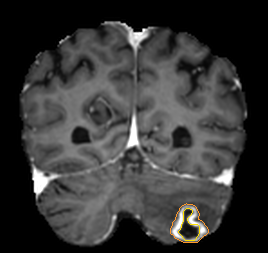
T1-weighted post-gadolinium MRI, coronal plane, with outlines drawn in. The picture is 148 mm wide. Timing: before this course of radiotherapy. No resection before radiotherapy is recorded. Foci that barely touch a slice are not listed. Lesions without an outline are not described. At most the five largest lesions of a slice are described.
Orange: tumor; yellow: necrotic core.
A metastasis in the left cerebellar hemisphere measures 22 × 20 mm. A rim of enhancement surrounds a non-enhancing core.